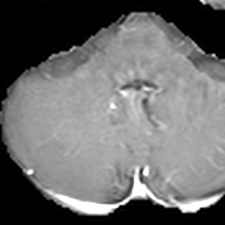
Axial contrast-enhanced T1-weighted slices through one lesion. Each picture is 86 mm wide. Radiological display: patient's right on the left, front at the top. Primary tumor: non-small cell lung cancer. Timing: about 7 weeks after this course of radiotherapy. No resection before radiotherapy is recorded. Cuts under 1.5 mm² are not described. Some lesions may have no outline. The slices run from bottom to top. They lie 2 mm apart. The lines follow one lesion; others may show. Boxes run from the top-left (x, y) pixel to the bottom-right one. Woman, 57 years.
Slice 1: the lesion has no outline here.
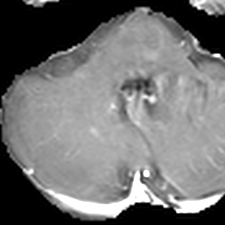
Slice 2: 4 mm, faint, box (90, 127) to (100, 136).
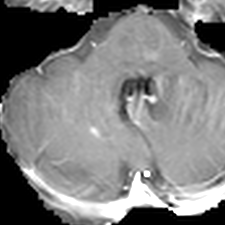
Slice 3: 6 × 4 mm, box (88, 127) to (101, 137).
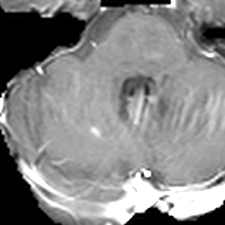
Slice 4: 5 × 4 mm, box (90, 127) to (103, 137).
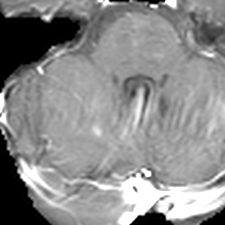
Slice 5: 5 × 4 mm, box (90, 124) to (101, 137).
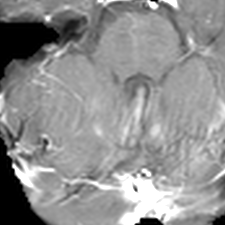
Slice 6: 4 mm, box (93, 125) to (101, 135).
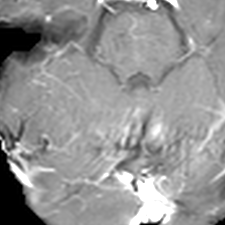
Slice 7: the lesion has no outline here.
{"lesion": "enhancing lesion in the right cerebellar hemisphere", "size": "6 × 4 mm axial, 10 mm high, 0.12 mL"}